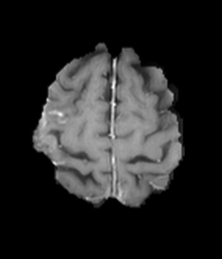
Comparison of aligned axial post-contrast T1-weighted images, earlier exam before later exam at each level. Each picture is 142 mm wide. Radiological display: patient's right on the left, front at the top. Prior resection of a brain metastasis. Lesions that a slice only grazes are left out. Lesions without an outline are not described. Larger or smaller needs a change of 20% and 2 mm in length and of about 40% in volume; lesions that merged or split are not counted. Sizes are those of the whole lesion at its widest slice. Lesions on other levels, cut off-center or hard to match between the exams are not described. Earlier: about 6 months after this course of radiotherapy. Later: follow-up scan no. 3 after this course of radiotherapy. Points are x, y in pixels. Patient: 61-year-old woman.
Level 1, earlier: enhancing tissue at the operated site in the right frontoparietal region, 21 mm, (52, 119).
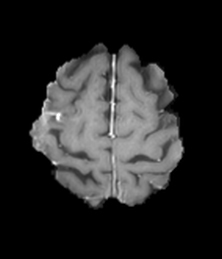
Level 1, later: the enhancing tissue at the operated site in the right frontoparietal region has a volume of 0.17 mL, previously 1.7 mL, (57, 119).
- Outlined metastases on the whole exam apart from tissue at the site of surgery: none earlier, none now.
- Their volume is 0 mL, previously 0 mL.